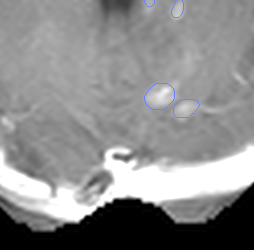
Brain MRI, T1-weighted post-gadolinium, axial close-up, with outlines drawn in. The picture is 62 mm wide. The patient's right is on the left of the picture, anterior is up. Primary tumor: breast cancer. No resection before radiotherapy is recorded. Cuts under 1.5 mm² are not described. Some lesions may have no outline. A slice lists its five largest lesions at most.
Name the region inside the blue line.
An enhancing nodule, 8 × 6 mm, lies in the left cerebellar hemisphere. A poorly enhancing lesion, 2 mm in the part shown, lies in the left posterior fossa. A metastatic lesion, 4 mm in the part shown, lies in the left cerebellar hemisphere. There is a lesion in the left cerebellar hemisphere, measuring 6 × 4 mm. Its enhancement is faint at this level.